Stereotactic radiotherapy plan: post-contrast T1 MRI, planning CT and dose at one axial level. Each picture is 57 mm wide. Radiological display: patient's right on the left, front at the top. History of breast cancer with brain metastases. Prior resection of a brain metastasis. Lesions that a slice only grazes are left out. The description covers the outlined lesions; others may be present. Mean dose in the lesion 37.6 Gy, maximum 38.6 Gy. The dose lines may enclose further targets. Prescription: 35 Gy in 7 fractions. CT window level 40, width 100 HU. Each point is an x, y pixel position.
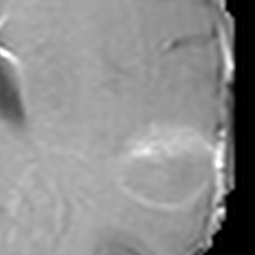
In the left parietal lobe there is outlined tissue at the site of surgery, 19 × 9 mm. It barely stands out from the surrounding brain here. Position: (153, 144).
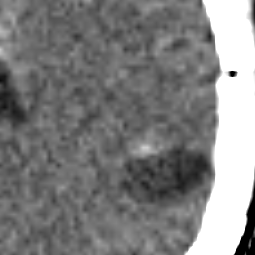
Planning CT at the same level.
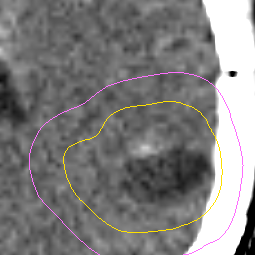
CT with isodose lines: the yellow line is the prescription dose and the magenta line half of it.
{"prescription line": "encloses all or nearly all of the lesion on this slice", "covered by the prescription dose": "100% of the volume"}